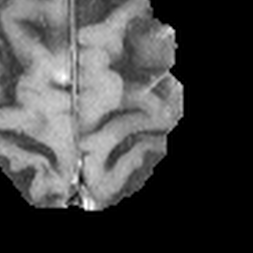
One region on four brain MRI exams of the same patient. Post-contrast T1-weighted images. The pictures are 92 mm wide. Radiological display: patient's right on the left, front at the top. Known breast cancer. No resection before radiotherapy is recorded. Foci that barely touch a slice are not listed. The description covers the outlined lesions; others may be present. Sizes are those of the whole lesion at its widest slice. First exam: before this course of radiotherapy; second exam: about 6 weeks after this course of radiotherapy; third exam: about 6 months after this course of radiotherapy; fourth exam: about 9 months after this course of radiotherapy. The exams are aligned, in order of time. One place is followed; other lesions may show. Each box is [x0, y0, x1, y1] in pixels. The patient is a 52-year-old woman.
First exam: 9 × 8 mm, 0.23 mL, box [51, 70, 71, 85].
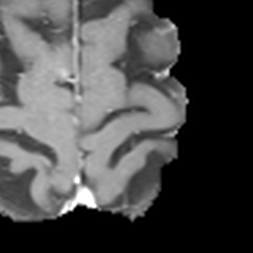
Second exam: 6 × 5 mm, 0.14 mL, faint, box [58, 68, 71, 79].
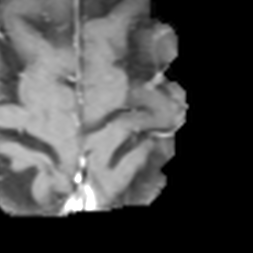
Third exam: no lesion outlined at this place.
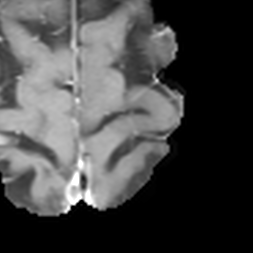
Fourth exam: no lesion outlined at this place.
The images follow a lesion at the surface of the paramedian frontal region. On the second exam, it is smaller: 6 mm, previously 9 mm (volume 0.23 to 0.14 mL). On the third exam, it is not outlined any more (6 mm before). On the fourth exam, it still has no outline.